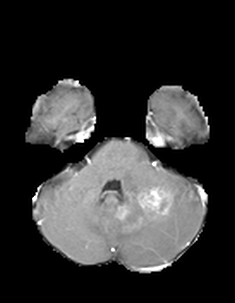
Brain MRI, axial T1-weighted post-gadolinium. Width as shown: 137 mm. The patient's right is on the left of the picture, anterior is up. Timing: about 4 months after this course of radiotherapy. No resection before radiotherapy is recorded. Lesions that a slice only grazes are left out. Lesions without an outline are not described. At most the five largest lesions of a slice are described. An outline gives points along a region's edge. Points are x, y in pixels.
There is an enhancing metastasis in the left cerebellar hemisphere, measuring 36 × 21 mm. In the picture: outline 159,186 172,191 174,196 169,216 149,222 139,230 127,232 125,223 115,216 118,207 125,204 132,206 134,217 136,214 135,197 143,189.